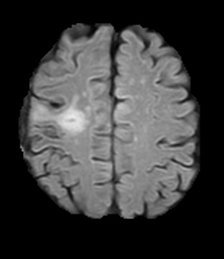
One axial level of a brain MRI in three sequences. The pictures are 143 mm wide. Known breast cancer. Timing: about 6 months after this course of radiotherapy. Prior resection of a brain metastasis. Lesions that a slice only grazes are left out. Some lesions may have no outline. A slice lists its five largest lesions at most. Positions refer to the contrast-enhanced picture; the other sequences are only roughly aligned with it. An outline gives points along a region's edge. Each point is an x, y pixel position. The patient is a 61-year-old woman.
T2 FLAIR image.
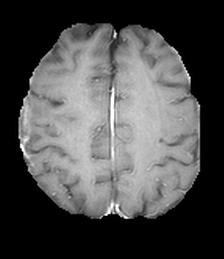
Contrast-enhanced T1-weighted image.
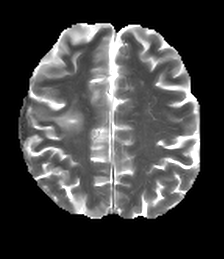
T2-weighted image.
There is outlined tissue at the operated site over the right frontoparietal region, measuring 22 × 7 mm. It is faint on this slice. Location in the picture: outline 24,106 29,107 30,109 30,117 28,120 30,136 24,141 21,137 23,133 21,129 21,117 23,114 22,107.